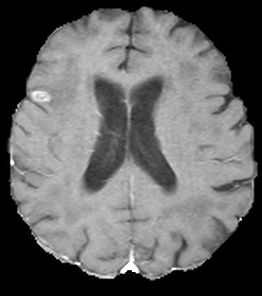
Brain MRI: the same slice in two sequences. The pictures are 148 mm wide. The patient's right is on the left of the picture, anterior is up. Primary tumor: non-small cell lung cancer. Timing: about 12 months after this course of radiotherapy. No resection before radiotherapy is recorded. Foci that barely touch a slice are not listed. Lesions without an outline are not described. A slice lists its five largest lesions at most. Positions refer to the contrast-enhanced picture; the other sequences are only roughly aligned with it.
Post-contrast T1-weighted image.
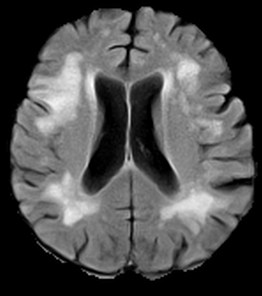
FLAIR image.
Findings: In the right frontal lobe there is a metastatic lesion, 12 × 8 mm. Bright T2/FLAIR signal (edema or treatment change) of 16 × 8 mm surrounds it.
Impression: Metastatic lesion in the right frontal lobe.